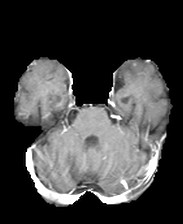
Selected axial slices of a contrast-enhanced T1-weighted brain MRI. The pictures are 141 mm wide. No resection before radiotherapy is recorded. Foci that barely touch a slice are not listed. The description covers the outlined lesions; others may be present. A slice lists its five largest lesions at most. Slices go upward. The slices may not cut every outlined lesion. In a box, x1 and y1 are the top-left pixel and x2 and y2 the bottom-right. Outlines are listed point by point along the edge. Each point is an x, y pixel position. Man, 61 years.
Slice 1: Faint lesion in the left medial cerebellum, 5 × 4 mm, outline 104,155 107,155 107,158 103,161 101,159.
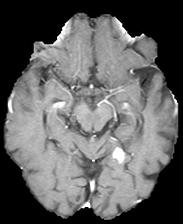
Slice 2: Metastatic lesion in the left temporo-occipital region, 14 × 12 mm.
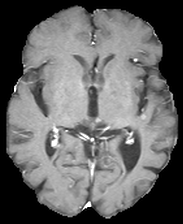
Slice 3: Poorly enhancing lesion in the left temporo-insular region, 7 × 7 mm, outline 140,113 145,113 147,115 147,118 143,121 140,120 139,117.
Findings: Three metastases are outlined on this exam, with a total volume of 1.3 mL. The largest by volume, 14 × 12 mm, is in the left temporo-occipital region. Supratentorial: two; infratentorial: one.
Impression: Multiple brain metastases.